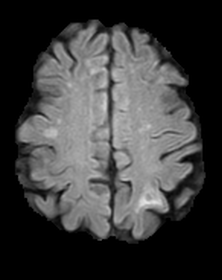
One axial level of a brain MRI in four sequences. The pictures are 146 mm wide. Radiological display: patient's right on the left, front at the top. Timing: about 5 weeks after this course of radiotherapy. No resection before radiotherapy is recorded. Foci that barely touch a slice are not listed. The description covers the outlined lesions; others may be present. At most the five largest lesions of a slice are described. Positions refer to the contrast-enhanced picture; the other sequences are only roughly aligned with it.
T2 FLAIR image.
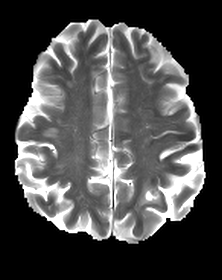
T2-weighted image.
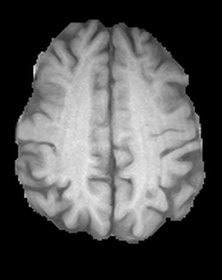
Pre-contrast T1-weighted image.
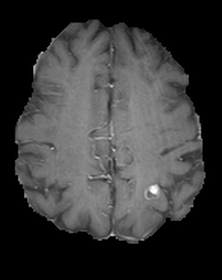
Contrast-enhanced T1-weighted image.
An enhancing lesion, 13 × 11 mm, lies in the left parietal lobe. Its center does not enhance, in keeping with necrosis. Bright T2/FLAIR signal (edema or treatment change) of 18 × 15 mm surrounds it.